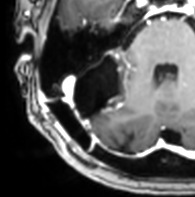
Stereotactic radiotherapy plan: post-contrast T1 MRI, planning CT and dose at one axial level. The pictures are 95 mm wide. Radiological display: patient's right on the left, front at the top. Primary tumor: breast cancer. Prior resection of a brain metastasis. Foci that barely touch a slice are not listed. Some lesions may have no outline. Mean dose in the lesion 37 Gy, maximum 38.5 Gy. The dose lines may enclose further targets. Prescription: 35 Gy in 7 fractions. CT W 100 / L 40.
Enhancing tissue at the operated site, 31 mm from end to end in three parts, lies over the right cerebellar hemisphere.
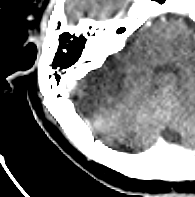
Planning CT at the same level.
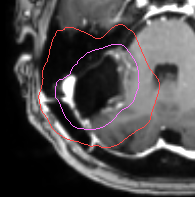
MRI with isodose lines: the magenta line is the prescription dose and the red line half of it.
On this slice all or nearly all of the lesion lies inside the prescription line. The prescription dose covers 100% of the lesion's volume.